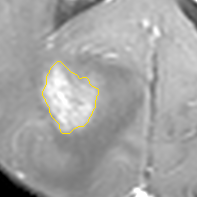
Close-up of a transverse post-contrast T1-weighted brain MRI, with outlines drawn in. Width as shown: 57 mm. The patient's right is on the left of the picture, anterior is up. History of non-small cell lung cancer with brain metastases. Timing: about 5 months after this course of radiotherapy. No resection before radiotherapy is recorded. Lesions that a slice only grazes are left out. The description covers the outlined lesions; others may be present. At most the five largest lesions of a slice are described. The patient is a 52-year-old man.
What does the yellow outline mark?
An enhancing mass in the right parieto-occipital region measures 21 × 16 mm.